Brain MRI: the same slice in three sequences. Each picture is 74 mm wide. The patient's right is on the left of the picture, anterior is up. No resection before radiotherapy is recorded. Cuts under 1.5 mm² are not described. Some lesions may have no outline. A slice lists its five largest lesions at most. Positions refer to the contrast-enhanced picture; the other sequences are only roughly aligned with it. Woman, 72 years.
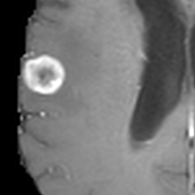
T1-weighted post-gadolinium image.
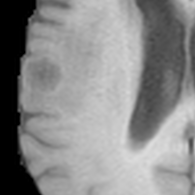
Pre-contrast T1-weighted image.
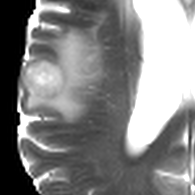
T2-weighted image.
In the right frontoparietal region there is a metastatic lesion, 18 × 16 mm. Its center does not enhance, in keeping with necrosis. T2/FLAIR-bright signal around it, in keeping with edema, spans 37 × 29 mm.